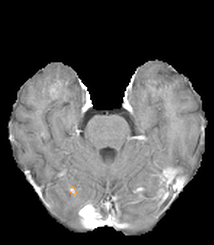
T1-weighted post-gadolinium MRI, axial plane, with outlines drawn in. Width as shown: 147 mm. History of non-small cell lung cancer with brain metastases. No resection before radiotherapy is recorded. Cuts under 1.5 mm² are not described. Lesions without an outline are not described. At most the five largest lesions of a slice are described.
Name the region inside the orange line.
An enhancing metastasis, 5 × 4 mm, lies near the tentorium on the right.